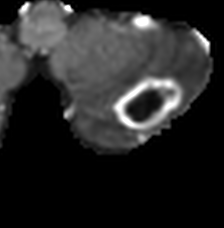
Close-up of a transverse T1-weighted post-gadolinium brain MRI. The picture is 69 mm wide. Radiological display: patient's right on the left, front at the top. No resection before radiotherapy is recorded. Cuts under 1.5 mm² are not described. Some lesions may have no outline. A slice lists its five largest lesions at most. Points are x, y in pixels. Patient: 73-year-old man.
- An enhancing metastasis in the left cerebellar hemisphere measures 23 × 17 mm. It enhances as a rim around a necrotic center. Position: (147, 104).